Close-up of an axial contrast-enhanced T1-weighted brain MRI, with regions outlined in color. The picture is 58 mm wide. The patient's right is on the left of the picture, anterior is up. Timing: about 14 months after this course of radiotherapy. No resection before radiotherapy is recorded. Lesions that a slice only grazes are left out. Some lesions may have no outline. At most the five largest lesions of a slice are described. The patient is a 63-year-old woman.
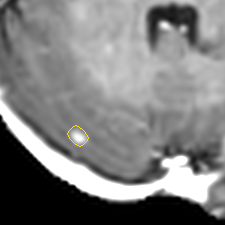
Yellow: tumor.
There is an enhancing nodule near the tentorium on the right, measuring 5 × 5 mm.